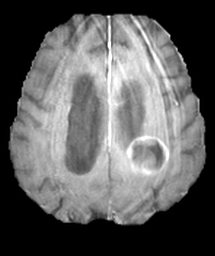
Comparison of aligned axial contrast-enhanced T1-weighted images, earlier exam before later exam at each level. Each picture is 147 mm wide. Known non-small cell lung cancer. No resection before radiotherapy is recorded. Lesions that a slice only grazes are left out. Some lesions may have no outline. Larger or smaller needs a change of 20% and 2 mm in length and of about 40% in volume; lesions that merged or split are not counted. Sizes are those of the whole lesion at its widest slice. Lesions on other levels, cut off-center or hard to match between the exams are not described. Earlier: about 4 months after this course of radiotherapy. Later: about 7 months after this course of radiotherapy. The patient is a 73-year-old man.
Level 1, earlier: lesion in the left frontoparietal region, 37 mm.
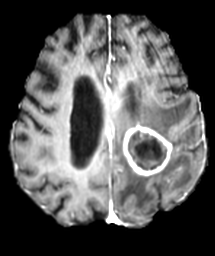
Level 1, later: the lesion in the left frontoparietal region measures 37 mm, previously 37 mm (volume 18 to 17 mL).
Lesions described: one.